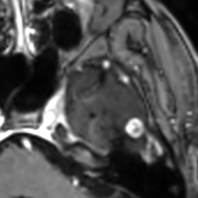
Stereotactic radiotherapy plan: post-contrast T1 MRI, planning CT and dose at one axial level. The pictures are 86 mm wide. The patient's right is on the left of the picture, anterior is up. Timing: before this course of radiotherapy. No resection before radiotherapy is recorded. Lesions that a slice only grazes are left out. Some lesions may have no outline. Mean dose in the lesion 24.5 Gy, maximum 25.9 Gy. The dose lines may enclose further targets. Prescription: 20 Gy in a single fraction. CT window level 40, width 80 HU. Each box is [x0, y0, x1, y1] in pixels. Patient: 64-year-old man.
There is an enhancing lesion in the left temporal lobe, measuring 11 × 10 mm. Position: box [123, 116, 144, 140].
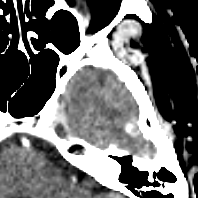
Planning CT at the same level.
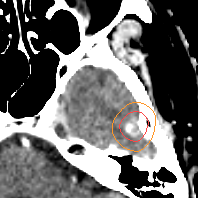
CT with isodose lines: the red line is the prescription dose and the orange line half of it.
On this slice all or nearly all of the lesion lies inside the prescription line. The prescription dose covers 100% of the lesion's volume. The half-dose line encloses 21 × 19 mm on this slice.